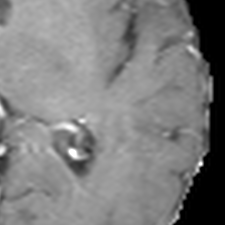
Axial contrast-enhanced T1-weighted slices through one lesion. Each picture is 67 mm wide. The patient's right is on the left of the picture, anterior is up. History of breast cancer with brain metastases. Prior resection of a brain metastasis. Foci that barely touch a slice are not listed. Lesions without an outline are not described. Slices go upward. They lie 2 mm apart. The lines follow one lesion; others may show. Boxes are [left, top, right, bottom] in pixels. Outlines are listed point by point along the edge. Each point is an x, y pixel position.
Slice 1: the lesion has no outline here.
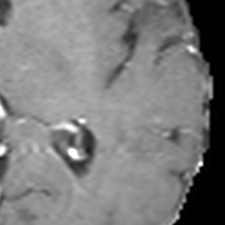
Slice 2: 2 mm, faint, box [154, 114, 162, 121].
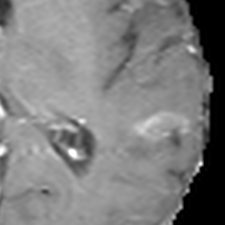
Slice 3: 17 × 10 mm, faint, box [134, 112, 190, 143].
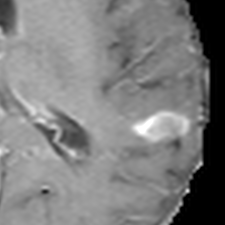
Slice 4: 18 × 11 mm, box [133, 109, 194, 145].
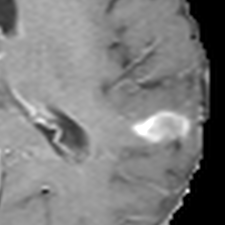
Slice 5: 21 × 11 mm, box [129, 109, 198, 146].
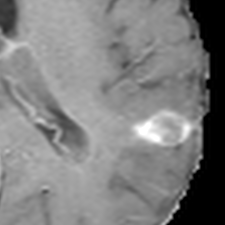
Slice 6: 20 × 12 mm, box [131, 109, 198, 146].
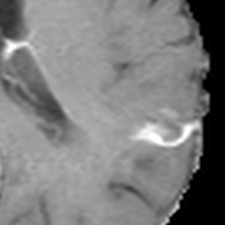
Slice 7: 20 × 13 mm, box [130, 106, 196, 146].
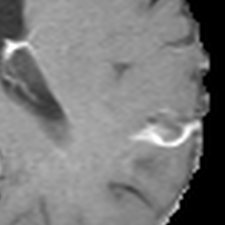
Slice 8: 19 × 13 mm, outline 161,106 172,106 184,118 196,124 196,132 182,146 157,146 134,138 137,129 150,121 166,139 170,139 177,133 177,119 158,113.
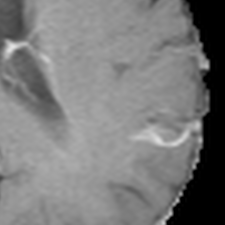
Slice 9: 17 × 9 mm, box [133, 119, 190, 146].
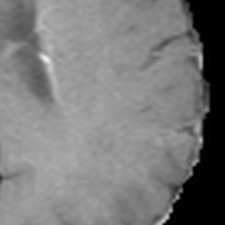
Slice 10: the lesion has no outline here.
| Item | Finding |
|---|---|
| Lesion | enhancing tissue at the site of surgery in the left temporoparietal region |
| Size | 21 × 11 mm axial, 16 mm high, 1.6 mL |